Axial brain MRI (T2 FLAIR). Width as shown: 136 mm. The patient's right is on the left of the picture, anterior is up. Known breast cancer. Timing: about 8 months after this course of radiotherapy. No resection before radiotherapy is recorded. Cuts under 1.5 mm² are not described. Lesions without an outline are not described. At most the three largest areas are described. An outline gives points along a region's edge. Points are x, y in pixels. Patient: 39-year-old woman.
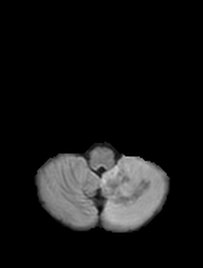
A lesion of 36 × 30 mm in the left cerebellar hemisphere has surrounding bright signal, in keeping with edema, over 47 × 44 mm. Extent of the bright signal: outline (123, 159) (135, 159) (150, 165) (164, 181) (163, 198) (159, 206) (149, 219) (137, 225) (118, 224) (103, 216) (104, 206) (120, 211) (131, 210) (150, 190) (150, 183) (143, 178) (130, 187) (131, 179) (128, 173) (116, 168). A further patch of bright signal, 9 × 3 mm, borders the same lesion. Extent of the bright signal: outline (112, 168) (113, 171) (111, 173) (102, 177) (107, 170).